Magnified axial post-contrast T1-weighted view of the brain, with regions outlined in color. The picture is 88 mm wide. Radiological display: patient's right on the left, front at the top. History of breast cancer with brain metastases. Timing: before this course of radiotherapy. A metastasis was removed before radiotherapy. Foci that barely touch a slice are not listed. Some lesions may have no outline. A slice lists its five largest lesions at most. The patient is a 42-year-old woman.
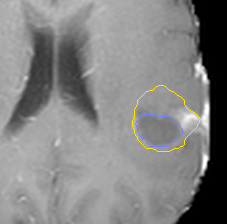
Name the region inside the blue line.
The non-enhancing core, 18 × 13 mm.
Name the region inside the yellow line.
Outlined tissue at the site of surgery, 26 × 26 mm, lies in the left cerebral hemisphere. Its center does not enhance.